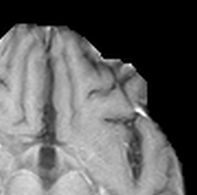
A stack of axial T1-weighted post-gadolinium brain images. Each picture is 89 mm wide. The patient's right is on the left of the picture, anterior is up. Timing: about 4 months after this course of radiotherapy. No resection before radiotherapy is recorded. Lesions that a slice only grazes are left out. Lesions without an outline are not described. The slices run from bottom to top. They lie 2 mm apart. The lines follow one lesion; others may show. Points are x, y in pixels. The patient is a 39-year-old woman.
Slice 1: the lesion has no outline here.
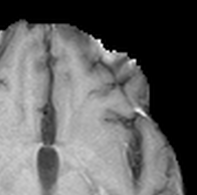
Slice 2: 5 mm, (108, 58).
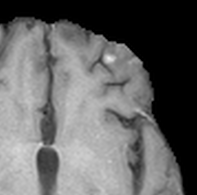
Slice 3: 6 × 5 mm, (108, 58).
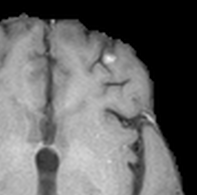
Slice 4: 6 × 5 mm, (107, 58).
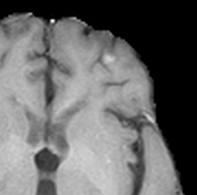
Slice 5: 6 × 5 mm, (108, 58).
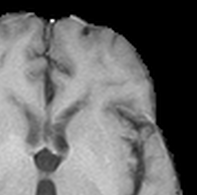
Slice 6: 5 mm, faint, (106, 57).
There is an enhancing nodule at the surface of the left frontal lobe. It measures 6 × 5 mm in the axial plane and 9 mm in total height, with a volume of 0.16 mL.